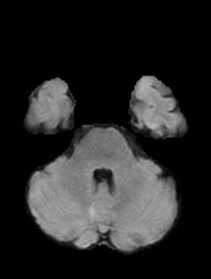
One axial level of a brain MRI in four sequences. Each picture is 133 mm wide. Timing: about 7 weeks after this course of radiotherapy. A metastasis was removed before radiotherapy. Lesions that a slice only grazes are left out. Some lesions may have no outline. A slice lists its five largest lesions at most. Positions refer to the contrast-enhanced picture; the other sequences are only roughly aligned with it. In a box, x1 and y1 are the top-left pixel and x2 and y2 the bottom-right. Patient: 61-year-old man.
FLAIR image.
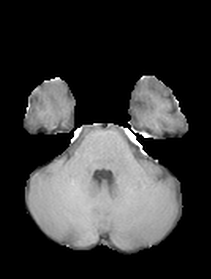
Pre-contrast T1-weighted image.
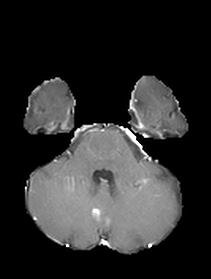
Contrast-enhanced T1-weighted image.
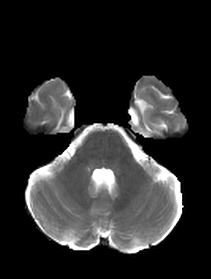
T2-weighted image.
Findings: There is an enhancing nodule in the right medial cerebellum, measuring 10 × 7 mm. Position: box x1=91 y1=207 x2=101 y2=221. A faint lesion, 5 × 4 mm, lies in the cerebellum near the midline. No surrounding edema is seen on this slice. Location in the picture: box x1=106 y1=217 x2=111 y2=225.
Impression: Multiple brain metastases.